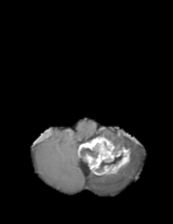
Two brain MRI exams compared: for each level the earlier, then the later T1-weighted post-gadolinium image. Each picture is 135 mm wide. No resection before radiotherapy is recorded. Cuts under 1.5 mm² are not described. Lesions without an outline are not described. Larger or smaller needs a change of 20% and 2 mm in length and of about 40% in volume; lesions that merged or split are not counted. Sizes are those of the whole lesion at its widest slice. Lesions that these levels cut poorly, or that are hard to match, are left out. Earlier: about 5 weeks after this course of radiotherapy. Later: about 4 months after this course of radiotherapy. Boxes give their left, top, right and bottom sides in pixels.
Level 1, earlier: lesion in the left cerebellar hemisphere, 43 mm, box left=77, top=137, right=131, bottom=176.
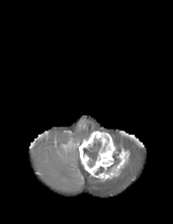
Level 1, later: the lesion in the left cerebellar hemisphere has a volume of 26 mL, previously 20 mL, box left=79, top=131, right=130, bottom=181.
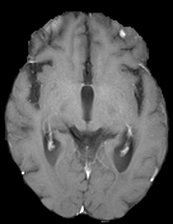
Level 2, earlier: lesion at the surface of the left frontal lobe, 7 mm, box left=119, top=30, right=126, bottom=38.
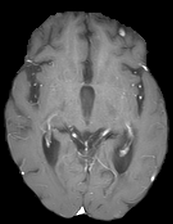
Level 2, later: the lesion at the surface of the left frontal lobe measures about the same, 8 mm, box left=118, top=28, right=126, bottom=37.
Findings: Outlined metastases on the whole exam: three earlier, two now. Their volume is 27 mL, previously 21 mL. Among the lesions described: one stable.